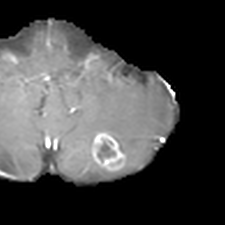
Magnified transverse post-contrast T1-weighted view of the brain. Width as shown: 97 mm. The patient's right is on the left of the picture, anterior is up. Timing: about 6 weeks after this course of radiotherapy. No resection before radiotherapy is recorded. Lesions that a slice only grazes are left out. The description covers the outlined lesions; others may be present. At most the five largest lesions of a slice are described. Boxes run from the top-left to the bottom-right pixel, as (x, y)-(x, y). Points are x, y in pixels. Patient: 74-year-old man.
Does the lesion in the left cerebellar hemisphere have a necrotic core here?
Yes, a necrotic core is outlined in it.
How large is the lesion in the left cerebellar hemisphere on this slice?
About 20 × 14 mm.